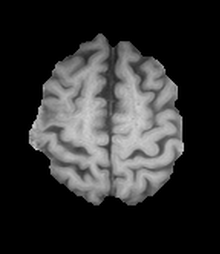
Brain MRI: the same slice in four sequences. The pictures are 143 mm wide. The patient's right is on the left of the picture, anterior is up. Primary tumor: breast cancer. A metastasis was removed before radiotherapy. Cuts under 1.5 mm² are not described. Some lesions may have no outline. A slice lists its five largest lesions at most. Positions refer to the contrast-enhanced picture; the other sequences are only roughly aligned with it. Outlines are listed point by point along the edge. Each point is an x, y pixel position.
Unenhanced T1-weighted image.
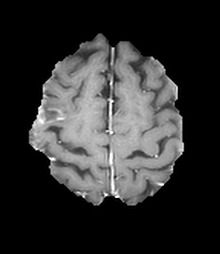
Post-contrast T1-weighted image.
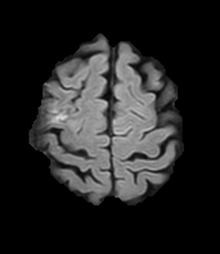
FLAIR image.
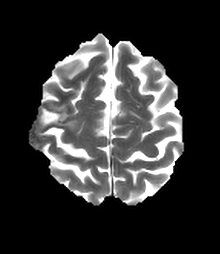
T2-weighted image.
Enhancing tissue at the operated site in the right frontoparietal region measures 20 × 13 mm. T2/FLAIR-bright signal of 8 × 2 mm, in keeping with edema, is outlined beside it. Location in the picture: outline (48, 105) (60, 108) (68, 116) (56, 124) (38, 124) (41, 111), with a gap at outline (49, 110) (55, 110) (58, 114) (48, 121) (46, 119) (46, 112).